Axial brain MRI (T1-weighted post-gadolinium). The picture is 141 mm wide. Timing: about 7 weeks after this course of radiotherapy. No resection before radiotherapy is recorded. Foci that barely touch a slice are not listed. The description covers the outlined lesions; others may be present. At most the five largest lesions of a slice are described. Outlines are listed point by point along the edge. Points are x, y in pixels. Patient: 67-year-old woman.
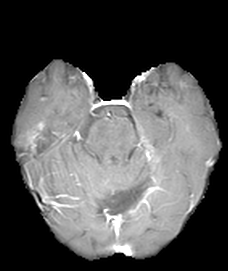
A faint lesion in the medial cerebellum, mostly on the left measures 37 × 19 mm. In the picture: outline 144,174 151,180 150,189 131,209 112,213 97,205 95,196 100,188.